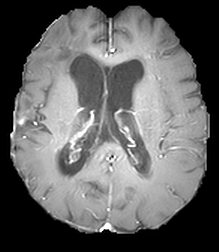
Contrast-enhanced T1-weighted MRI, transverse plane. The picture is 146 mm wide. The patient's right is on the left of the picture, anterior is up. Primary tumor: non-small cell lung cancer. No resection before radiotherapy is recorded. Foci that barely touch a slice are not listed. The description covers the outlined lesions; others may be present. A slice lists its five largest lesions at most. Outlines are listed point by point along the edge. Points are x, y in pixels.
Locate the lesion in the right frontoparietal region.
Outline 21,115 25,115 27,121 22,126 18,126 16,122.
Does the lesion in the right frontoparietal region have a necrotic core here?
No necrotic core is outlined in it.
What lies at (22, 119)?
An enhancing nodule, 8 × 6 mm, lies in the right frontoparietal region.